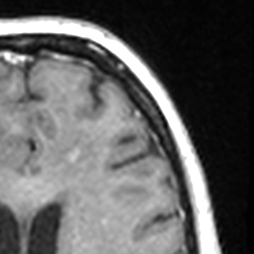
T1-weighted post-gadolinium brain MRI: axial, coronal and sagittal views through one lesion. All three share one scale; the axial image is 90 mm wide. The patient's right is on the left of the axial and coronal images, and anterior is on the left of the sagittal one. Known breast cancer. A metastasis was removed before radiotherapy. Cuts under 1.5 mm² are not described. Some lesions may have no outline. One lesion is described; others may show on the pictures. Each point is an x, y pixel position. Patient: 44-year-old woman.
Axial: 7 × 6 mm, faint, (72, 157).
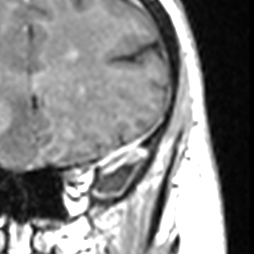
Coronal: 6 × 6 mm, faint, (72, 54).
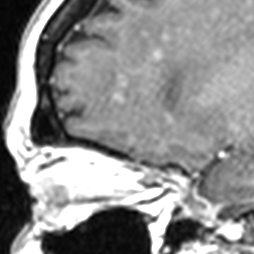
Sagittal: 6 × 5 mm, faint, (156, 54).
The images show an enhancing nodule in the left frontal lobe. It measures 7 × 6 mm in the axial plane and 5 mm in total height, with a volume of 0.09 mL.